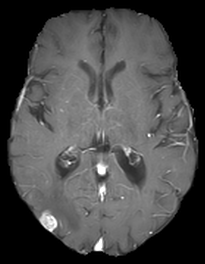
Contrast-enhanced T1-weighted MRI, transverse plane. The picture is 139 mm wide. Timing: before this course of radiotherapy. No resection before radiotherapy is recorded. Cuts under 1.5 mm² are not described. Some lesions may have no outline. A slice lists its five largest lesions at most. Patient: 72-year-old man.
{"lesion 1": "metastatic lesion in the right parieto-occipital region, 16 × 14 mm"}